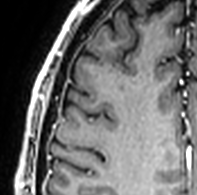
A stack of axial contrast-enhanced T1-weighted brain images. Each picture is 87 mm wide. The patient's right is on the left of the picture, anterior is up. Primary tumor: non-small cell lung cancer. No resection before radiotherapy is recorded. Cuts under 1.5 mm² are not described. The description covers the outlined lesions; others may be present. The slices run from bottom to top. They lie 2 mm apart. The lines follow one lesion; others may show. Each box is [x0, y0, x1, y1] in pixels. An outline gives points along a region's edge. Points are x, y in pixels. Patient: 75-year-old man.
Slice 1: the lesion has no outline here.
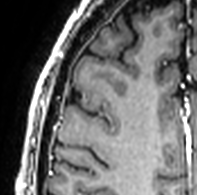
Slice 2: 3 mm, faint, box [90, 94, 96, 100].
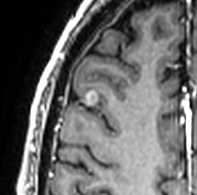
Slice 3: 9 × 8 mm, outline 91,89 96,90 101,95 101,100 97,106 88,108 85,105 85,93 87,90.
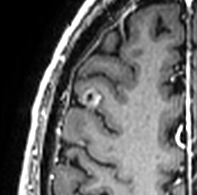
Slice 4: 10 × 10 mm, outline 89,87 103,94 103,103 94,110 88,110 80,100 81,94.
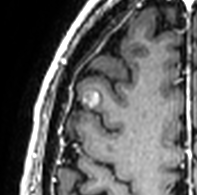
Slice 5: 10 × 9 mm, outline 89,89 96,90 101,95 101,102 95,108 88,108 80,98 85,90.
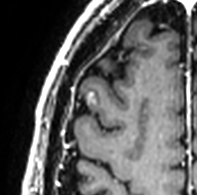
Slice 6: 8 × 7 mm, outline 87,90 94,90 96,92 99,98 98,105 89,107 85,105 85,93.
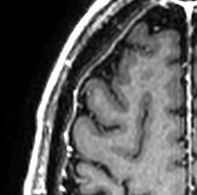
Slice 7: the lesion has no outline here.
- There is an enhancing metastasis in the right frontal lobe.
- Overall size: 10 × 10 mm axially, 10 mm craniocaudally; volume 0.43 mL.
- About 5% of the lesion is necrotic.